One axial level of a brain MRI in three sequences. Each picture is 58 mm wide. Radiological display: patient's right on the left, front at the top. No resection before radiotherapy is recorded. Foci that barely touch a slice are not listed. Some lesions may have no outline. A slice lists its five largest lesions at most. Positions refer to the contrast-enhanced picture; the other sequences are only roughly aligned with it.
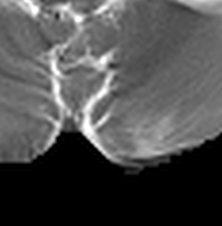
T2-weighted image.
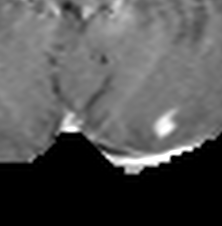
T1-weighted post-gadolinium image.
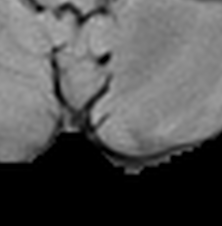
FLAIR image.
- An enhancing metastasis, 9 × 7 mm, lies in the left cerebellar hemisphere. No surrounding edema is seen on this slice.